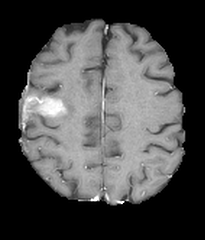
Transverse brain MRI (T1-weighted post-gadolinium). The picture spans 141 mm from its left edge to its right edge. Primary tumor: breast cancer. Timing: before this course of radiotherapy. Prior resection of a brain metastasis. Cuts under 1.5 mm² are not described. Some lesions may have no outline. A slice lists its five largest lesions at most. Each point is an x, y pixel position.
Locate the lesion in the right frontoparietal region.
(49, 107).
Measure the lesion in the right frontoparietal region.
About 32 × 19 mm.